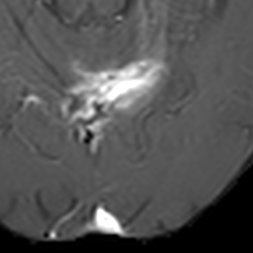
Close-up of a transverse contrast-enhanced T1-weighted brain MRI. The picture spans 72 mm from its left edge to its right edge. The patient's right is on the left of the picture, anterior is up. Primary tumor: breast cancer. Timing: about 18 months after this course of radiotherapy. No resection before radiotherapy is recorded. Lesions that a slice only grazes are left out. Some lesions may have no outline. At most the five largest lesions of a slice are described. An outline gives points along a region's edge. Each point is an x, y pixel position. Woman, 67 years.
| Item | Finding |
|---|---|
| Lesion 1 | enhancing lesion on both sides of the midline, 33 × 17 mm; outline 142,58 167,64 156,90 139,107 99,132 77,132 66,121 65,93 86,70 117,69 |